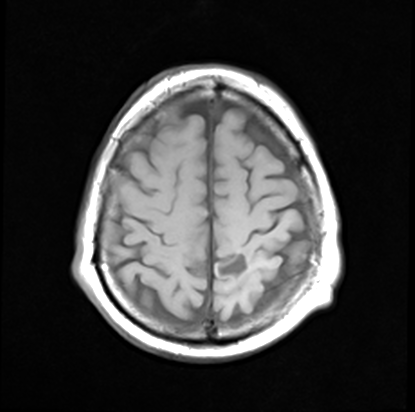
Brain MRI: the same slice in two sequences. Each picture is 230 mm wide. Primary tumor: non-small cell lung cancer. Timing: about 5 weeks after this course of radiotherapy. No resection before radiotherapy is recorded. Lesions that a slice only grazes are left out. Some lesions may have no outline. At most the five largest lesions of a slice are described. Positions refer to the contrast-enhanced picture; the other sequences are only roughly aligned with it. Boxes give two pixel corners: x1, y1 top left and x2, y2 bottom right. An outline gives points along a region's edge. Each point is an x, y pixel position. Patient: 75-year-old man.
Pre-contrast T1-weighted image.
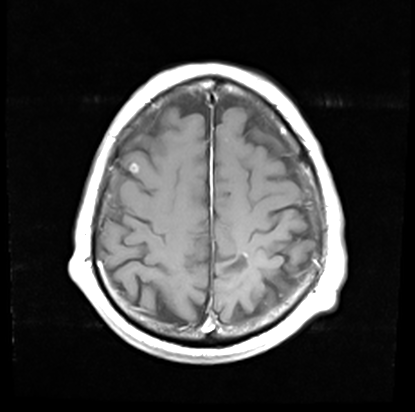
T1-weighted post-gadolinium image.
Two lesions are outlined on this slice. In the right frontal lobe there is an enhancing metastasis, 8 × 8 mm. Position: outline 131,162 138,162 142,166 142,171 139,174 133,175 128,171. A lesion in the left frontoparietal region measures 3 mm. Its enhancement is faint at this level. Location in the picture: box x1=243 y1=252 x2=248 y2=257.